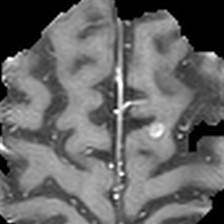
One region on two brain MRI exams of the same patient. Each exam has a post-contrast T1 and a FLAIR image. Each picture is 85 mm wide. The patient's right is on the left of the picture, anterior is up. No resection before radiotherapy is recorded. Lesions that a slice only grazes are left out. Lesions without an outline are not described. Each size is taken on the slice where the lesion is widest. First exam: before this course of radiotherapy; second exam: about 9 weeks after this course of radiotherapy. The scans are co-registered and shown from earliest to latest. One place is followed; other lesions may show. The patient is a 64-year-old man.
First exam: 8 × 7 mm, 0.24 mL.
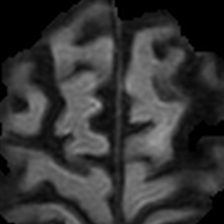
First exam, FLAIR: edema 10 × 6 mm at this level, 0.24 mL in all.
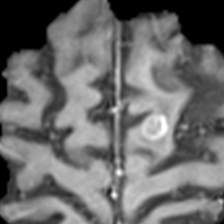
Second exam: 12 × 11 mm, 0.66 mL.
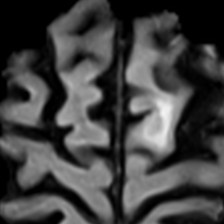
Second exam, FLAIR: edema 14 × 7 mm at this level, 2.1 mL in all.
Findings: The images follow a lesion in the left frontal lobe. On the second exam, it has grown from 8 to 12 mm. Over the same time the edema increased from 0.24 to 2.1 mL.
Impression: Larger lesion in the left frontal lobe.